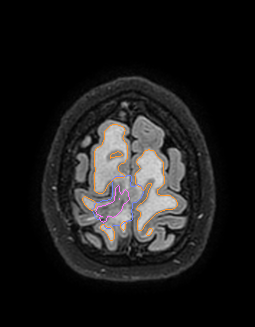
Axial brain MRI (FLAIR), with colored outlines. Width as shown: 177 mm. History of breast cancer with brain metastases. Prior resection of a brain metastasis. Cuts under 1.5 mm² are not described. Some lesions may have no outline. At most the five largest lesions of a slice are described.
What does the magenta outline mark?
The non-enhancing core, 27 × 14 mm.
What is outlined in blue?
There is outlined tumor tissue in the right frontoparietal region, measuring 40 × 28 mm.
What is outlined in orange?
FLAIR-bright signal (edema or treatment change), covering 15.4 cm² of this slice.